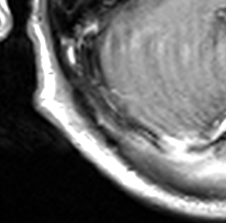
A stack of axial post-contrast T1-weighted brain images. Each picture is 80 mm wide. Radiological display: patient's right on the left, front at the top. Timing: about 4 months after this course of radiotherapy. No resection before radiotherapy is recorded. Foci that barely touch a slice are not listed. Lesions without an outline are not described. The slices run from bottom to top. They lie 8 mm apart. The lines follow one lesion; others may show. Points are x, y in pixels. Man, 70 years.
Slice 1: the lesion has no outline here.
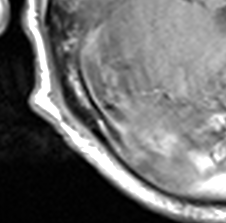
Slice 2: 21 × 10 mm, (166, 143).
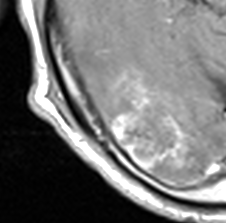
Slice 3: 41 × 25 mm, with a necrotic core, (149, 131).
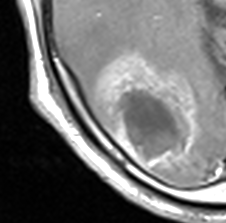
Slice 4: 48 × 34 mm, with a necrotic core, (152, 114).
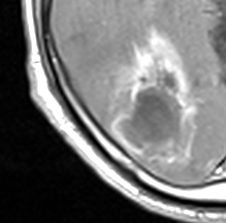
Slice 5: 52 × 34 mm, with a necrotic core, (150, 111).
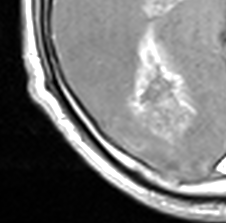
Slice 6: 47 × 28 mm, (160, 104).
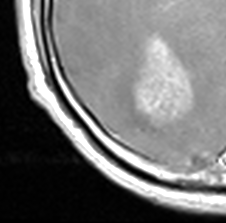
Slice 7: 33 × 22 mm, (164, 92).
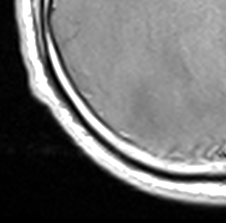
Slice 8: the lesion has no outline here.
The images show an enhancing metastasis in the right cerebral hemisphere. Overall size: 52 × 34 mm axially, 48 mm craniocaudally; volume 36 mL. About 21% of the lesion is necrotic.